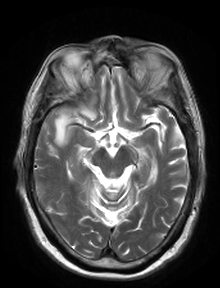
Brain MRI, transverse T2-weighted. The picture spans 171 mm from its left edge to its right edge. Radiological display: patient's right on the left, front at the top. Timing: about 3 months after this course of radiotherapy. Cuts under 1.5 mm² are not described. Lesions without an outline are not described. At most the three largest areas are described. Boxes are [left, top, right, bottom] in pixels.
Edema of 27 × 17 mm surrounds a 19 × 12 mm lesion in the right frontotemporal region. Extent of the bright signal: box [53, 115, 73, 148]. A further patch of bright signal, 17 × 11 mm, borders the same lesion. Extent of the bright signal: box [76, 106, 98, 121].